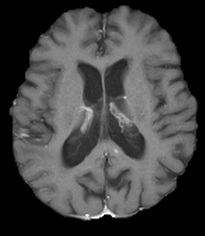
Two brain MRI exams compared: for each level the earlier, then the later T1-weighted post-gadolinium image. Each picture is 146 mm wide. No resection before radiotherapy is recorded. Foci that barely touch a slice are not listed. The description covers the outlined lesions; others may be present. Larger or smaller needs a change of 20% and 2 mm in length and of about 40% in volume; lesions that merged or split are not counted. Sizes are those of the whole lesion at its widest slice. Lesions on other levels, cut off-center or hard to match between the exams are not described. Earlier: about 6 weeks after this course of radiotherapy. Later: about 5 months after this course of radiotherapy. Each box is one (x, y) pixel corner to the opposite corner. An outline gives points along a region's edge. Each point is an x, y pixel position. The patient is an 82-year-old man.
Level 1, earlier: lesion in the left cerebral hemisphere, 6 mm, faint, outline 112,147 116,147 119,150 119,153 118,154 115,154 111,152 111,148.
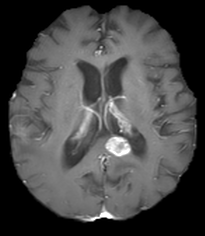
Level 1, later: the lesion in the left cerebral hemisphere is larger: 21 mm, previously 6 mm, outline 113,136 122,136 129,142 132,149 129,154 116,158 105,150 106,141.
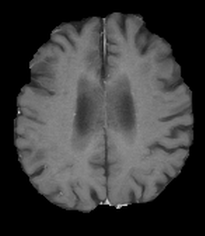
Level 2, earlier: no lesion outlined.
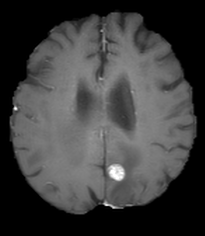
Level 2, later: the lesion in the left parietal lobe is visible now (15 mm) and was not on the earlier exam, outline 116,161 127,171 121,183 110,179 106,172 106,167.
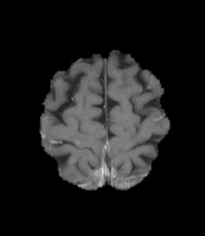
Level 3, earlier: lesion in the right frontoparietal region, 4 mm, faint, box (76, 141) to (81, 146).
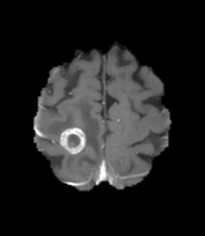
Level 3, later: the lesion in the right frontoparietal region has grown from 4 to 21 mm (volume 0.06 to 4.6 mL), outline 68,127 79,127 87,136 85,149 73,157 59,143 60,133.
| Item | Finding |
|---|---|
| Changes | two larger, one newly visible |